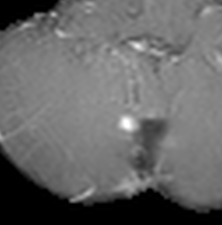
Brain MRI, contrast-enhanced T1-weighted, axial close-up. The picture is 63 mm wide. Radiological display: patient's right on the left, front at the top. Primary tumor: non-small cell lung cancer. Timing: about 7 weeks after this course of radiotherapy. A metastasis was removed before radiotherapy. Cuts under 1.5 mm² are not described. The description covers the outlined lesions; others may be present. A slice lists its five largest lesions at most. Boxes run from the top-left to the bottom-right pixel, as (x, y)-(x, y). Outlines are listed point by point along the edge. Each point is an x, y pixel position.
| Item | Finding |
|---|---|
| Lesion 1 | enhancing nodule in the right medial cerebellum, 6 × 5 mm; outline (127, 113) (140, 123) (135, 132) (126, 134) (117, 127) (119, 118) |
| Lesion 2 | lesion in the cerebellum near the midline, 3 mm, faint; box (164, 139)-(174, 147) |